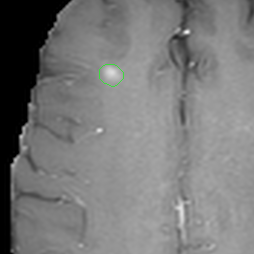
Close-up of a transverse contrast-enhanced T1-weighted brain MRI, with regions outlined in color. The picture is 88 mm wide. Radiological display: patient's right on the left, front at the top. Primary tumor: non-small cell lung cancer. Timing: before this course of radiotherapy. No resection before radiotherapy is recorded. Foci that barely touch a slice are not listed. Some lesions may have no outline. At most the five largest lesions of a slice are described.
Green: tumor.
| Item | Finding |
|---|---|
| Lesion 1 | faint lesion in the right frontal lobe, 9 × 7 mm |